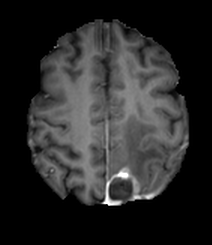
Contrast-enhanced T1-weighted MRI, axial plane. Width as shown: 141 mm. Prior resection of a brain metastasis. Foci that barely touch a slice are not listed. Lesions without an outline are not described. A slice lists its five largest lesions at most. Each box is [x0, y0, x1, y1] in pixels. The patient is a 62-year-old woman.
- Enhancing tissue at the operated site in the left parieto-occipital region measures 30 × 24 mm. Its center does not enhance. Position: box [102, 167, 141, 206].